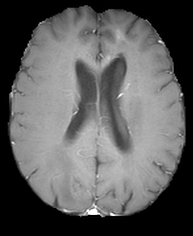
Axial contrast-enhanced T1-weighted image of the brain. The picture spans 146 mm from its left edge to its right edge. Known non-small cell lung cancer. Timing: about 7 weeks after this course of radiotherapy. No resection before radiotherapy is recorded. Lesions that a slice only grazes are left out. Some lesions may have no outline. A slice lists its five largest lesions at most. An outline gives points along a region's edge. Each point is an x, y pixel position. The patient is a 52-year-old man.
There is a faint lesion in the left frontal lobe, measuring 8 × 5 mm. Position: outline 117,29 121,30 122,35 121,39 116,38 116,30.